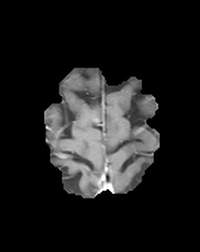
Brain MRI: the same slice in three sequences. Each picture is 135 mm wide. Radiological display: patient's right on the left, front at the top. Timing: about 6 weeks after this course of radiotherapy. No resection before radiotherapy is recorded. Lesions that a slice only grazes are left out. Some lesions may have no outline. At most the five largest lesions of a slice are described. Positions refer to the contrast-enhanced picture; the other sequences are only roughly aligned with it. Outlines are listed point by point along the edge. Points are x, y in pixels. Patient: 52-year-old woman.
Contrast-enhanced T1-weighted image.
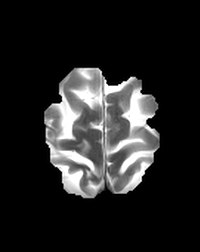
T2-weighted image.
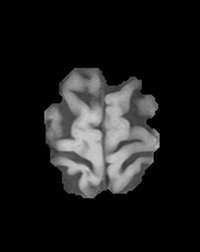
Pre-contrast T1-weighted image.
{"lesion 1": "lesion in the paramedian frontal region, 6 × 5 mm, faint; outline 94,115 101,118 100,124 93,121"}